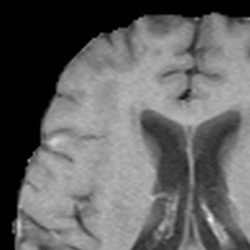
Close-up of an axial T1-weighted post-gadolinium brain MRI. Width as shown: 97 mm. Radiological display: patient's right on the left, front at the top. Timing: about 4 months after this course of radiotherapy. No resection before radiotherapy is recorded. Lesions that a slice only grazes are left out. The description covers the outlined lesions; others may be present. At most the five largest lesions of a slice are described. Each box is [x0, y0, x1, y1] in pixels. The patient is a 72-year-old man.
{"lesion 1": "metastasis in the right frontal lobe, 4 mm; box [51, 138, 59, 146]"}